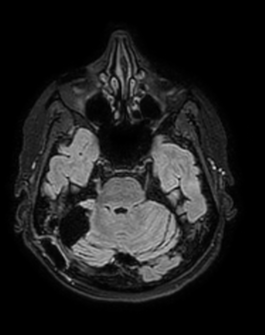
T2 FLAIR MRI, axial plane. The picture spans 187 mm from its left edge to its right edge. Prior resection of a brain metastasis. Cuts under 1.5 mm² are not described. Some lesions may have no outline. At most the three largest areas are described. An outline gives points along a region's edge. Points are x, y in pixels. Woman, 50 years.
Bright signal of 12 × 6 mm, edema or treatment change, lies around the site of surgery over the right cerebellar hemisphere. Extent of the bright signal: outline 87,199 93,199 95,201 92,205 88,205 86,208 81,208 79,206 80,201 84,201.